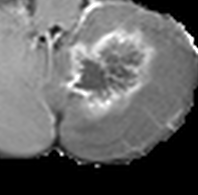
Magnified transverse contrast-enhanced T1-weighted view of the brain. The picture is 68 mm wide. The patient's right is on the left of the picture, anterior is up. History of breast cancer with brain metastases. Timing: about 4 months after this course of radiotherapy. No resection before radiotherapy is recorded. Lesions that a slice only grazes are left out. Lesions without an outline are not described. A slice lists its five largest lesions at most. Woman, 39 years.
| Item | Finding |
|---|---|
| Lesion 1 | enhancing lesion in the left cerebellar hemisphere, 36 × 28 mm, rim-enhancing |